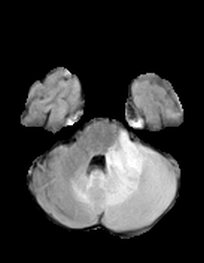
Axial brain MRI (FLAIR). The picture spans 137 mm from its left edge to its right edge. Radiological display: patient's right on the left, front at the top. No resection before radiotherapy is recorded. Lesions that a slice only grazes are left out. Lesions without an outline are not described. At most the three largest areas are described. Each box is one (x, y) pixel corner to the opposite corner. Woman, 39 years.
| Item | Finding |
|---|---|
| Edema 1 | 71 × 65 mm in the left cerebellar hemisphere; box (71, 131) to (176, 230) |